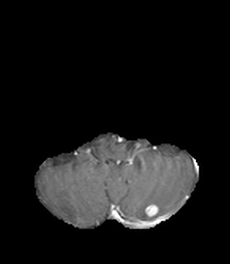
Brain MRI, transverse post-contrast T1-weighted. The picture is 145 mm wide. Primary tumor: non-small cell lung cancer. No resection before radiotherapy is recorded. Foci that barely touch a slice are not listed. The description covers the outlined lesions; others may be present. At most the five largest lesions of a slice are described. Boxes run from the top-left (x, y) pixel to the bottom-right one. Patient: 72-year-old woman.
- There is an enhancing lesion in the left cerebellar hemisphere, measuring 10 × 8 mm. In the picture: box (145, 203) to (160, 216).